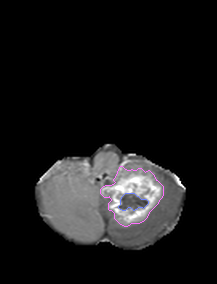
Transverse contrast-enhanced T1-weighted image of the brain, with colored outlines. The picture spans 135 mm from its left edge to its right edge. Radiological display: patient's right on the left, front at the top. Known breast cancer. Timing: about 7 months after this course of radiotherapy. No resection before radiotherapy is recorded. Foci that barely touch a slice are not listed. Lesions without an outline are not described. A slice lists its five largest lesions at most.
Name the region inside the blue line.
The necrotic core, 18 × 11 mm.
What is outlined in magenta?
An enhancing lesion in the left cerebellar hemisphere measures 39 × 37 mm. A necrotic, non-enhancing core lies within it.